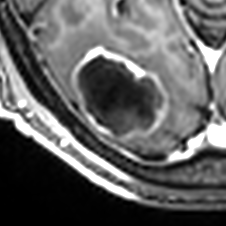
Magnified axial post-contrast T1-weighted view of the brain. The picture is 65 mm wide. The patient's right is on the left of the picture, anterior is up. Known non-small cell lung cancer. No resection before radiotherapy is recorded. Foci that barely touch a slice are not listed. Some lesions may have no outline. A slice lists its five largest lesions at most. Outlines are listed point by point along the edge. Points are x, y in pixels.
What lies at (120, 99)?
In the right parieto-occipital region there is a ring-enhancing metastasis, 31 × 24 mm. It is ring-enhancing with central necrosis.
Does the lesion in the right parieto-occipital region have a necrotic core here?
Yes, a necrotic core is outlined in it.
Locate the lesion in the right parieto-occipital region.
Outline (91, 46) (122, 53) (162, 79) (168, 111) (156, 132) (118, 142) (85, 120) (70, 75).